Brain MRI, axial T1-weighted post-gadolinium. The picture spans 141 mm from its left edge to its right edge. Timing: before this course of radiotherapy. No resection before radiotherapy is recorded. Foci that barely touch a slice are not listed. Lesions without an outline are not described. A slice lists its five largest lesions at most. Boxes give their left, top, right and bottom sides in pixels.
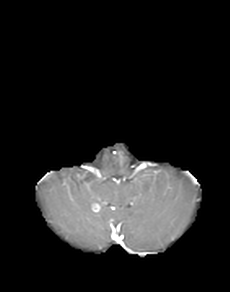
There is an enhancing metastasis in the right cerebellar hemisphere, measuring 8 × 7 mm. Position: box left=89, top=202, right=101, bottom=213.